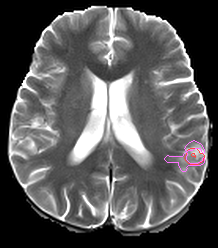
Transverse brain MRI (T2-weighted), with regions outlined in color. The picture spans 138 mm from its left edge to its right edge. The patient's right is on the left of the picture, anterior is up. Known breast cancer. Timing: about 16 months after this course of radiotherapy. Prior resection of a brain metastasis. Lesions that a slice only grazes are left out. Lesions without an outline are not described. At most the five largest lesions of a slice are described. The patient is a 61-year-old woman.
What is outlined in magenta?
T2-bright signal (edema or treatment change), covering 1.3 cm² of this slice.
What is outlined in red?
Outlined tumor tissue in the left temporoparietal region measures 12 × 10 mm.